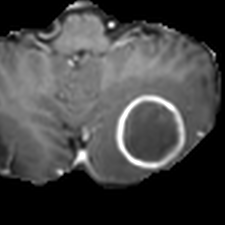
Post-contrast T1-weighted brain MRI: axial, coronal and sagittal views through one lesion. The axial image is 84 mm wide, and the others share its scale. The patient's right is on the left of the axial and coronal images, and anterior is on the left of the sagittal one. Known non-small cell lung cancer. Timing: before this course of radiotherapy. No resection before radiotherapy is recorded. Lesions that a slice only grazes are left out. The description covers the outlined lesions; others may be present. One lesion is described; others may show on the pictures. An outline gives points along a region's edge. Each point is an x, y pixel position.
Axial: 29 × 27 mm, outline (140, 94) (175, 102) (187, 128) (178, 159) (156, 171) (130, 166) (113, 140) (116, 117).
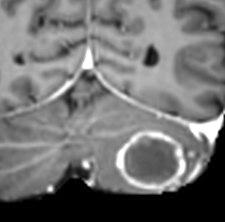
Coronal: 27 × 23 mm, outline (142, 129) (158, 129) (184, 146) (187, 172) (177, 185) (139, 190) (119, 176) (116, 149).
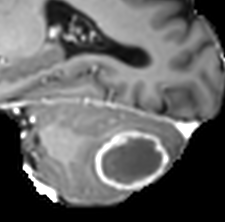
Sagittal: 29 × 23 mm, outline (126, 129) (157, 135) (171, 155) (163, 175) (140, 190) (107, 187) (94, 171) (95, 151).
{"lesion": "ring-enhancing metastasis in the left cerebellar hemisphere", "size": "29 × 27 mm axial, 23 mm high, 8.4 mL", "necrotic core": "45%"}